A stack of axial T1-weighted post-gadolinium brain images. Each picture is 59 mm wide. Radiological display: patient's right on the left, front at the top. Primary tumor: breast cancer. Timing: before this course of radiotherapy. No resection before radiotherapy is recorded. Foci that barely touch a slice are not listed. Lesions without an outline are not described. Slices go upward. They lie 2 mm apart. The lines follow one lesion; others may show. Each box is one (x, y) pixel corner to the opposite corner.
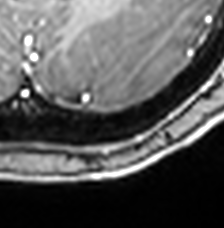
Slice 1: the lesion has no outline here.
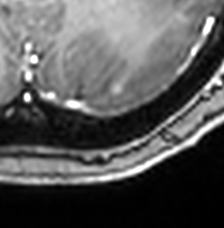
Slice 2: 6 × 5 mm, faint, box (106, 78) to (126, 97).
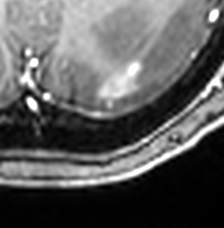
Slice 3: 15 × 9 mm, box (93, 59) to (139, 109).
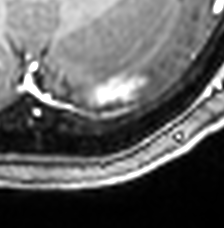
Slice 4: 17 × 8 mm, box (89, 70) to (150, 109).
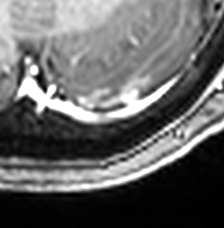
Slice 5: 20 × 6 mm, box (78, 78) to (150, 109).
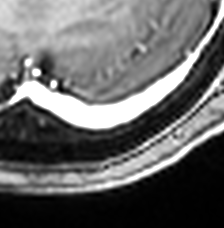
Slice 6: the lesion has no outline here.
There is an enhancing lesion in the left cerebellar hemisphere. Overall size: 20 × 6 mm axially, 8 mm craniocaudally; volume 0.65 mL.